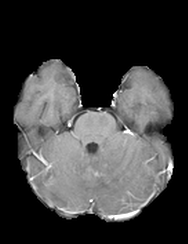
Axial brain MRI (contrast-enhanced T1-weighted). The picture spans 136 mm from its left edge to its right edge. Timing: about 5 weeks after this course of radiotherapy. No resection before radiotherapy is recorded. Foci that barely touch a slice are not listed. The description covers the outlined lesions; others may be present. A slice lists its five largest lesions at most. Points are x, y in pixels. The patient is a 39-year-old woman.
There is a lesion in the left cerebellar hemisphere, measuring 9 × 4 mm. It is faint on this slice. Position: (98, 174). A faint lesion in the left medial cerebellum measures 4 mm. Position: (105, 165).